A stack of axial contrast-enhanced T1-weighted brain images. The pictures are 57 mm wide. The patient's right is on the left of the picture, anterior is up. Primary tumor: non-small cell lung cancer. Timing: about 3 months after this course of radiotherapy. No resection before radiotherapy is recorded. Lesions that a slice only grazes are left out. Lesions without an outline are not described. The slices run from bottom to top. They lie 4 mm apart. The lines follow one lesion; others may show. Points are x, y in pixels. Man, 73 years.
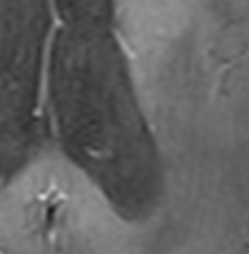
Slice 1: the lesion has no outline here.
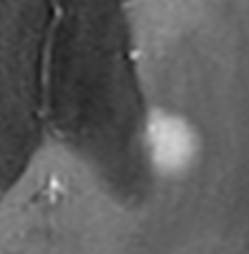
Slice 2: 17 × 13 mm, (172, 145).
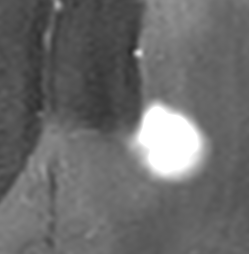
Slice 3: 22 × 20 mm, (168, 146).
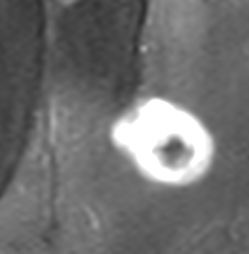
Slice 4: 28 × 23 mm, (164, 140).
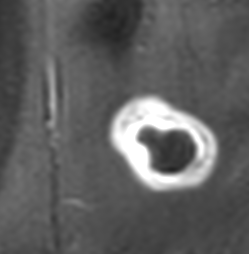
Slice 5: 28 × 24 mm, (165, 149).
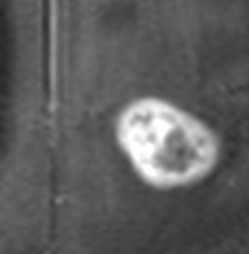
Slice 6: 27 × 22 mm, (167, 147).
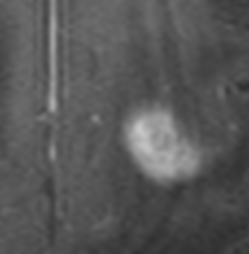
Slice 7: 24 × 18 mm, (164, 150).
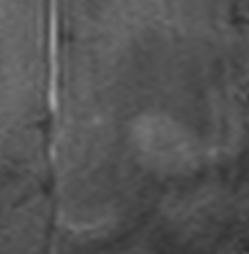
Slice 8: 16 × 11 mm, faint, (160, 141).
{"lesion": "enhancing metastasis in the left frontoparietal region", "size": "28 × 24 mm axial, 26 mm high, 8.7 mL"}